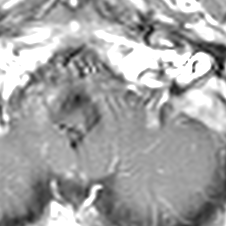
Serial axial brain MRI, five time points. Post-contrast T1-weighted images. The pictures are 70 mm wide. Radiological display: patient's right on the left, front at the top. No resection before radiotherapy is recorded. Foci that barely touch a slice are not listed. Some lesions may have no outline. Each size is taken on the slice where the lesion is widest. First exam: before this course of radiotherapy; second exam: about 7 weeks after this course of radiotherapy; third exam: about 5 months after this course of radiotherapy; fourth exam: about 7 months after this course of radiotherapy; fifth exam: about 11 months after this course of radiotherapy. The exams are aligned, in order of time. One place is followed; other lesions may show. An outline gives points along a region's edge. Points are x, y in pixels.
First exam: no lesion outlined at this place.
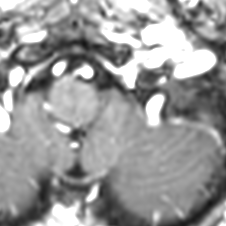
Second exam: no lesion outlined at this place.
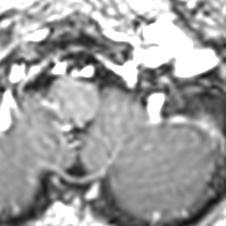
Third exam: no lesion outlined at this place.
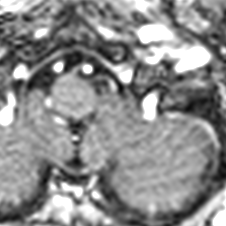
Fourth exam: no lesion outlined at this place.
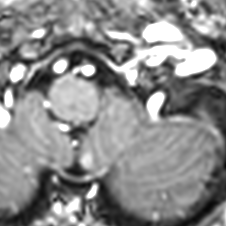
Fifth exam: 5 × 4 mm, 0.05 mL, outline 85,153 92,157 92,165 88,169 83,169 79,164 79,158.
Target: a metastasis in the cerebellum near the midline. On the second exam, it has no outline yet. On the third exam, it has no outline yet. On the fourth exam, it has no outline yet. On the fifth exam, it was not there before and measures 5 mm.